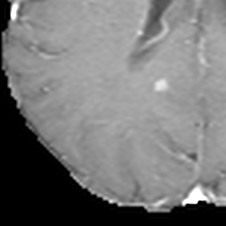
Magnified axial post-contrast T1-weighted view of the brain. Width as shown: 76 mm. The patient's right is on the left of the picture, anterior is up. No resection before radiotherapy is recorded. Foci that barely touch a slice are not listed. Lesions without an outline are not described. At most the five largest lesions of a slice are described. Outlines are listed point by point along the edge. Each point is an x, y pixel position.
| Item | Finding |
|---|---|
| Lesion 1 | enhancing metastasis in the right parietal lobe, 7 × 6 mm; outline 157,78 172,81 166,95 152,90 |